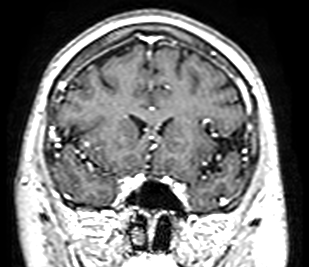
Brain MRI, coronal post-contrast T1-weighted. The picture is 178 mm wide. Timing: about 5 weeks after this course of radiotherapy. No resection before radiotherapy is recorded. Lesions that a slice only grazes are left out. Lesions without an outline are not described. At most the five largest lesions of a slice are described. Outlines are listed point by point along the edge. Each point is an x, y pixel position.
A metastasis, 9 × 6 mm, lies in the right fronto-insular region. Position: outline 91,135 96,136 96,143 92,147 85,147 83,142 86,141.